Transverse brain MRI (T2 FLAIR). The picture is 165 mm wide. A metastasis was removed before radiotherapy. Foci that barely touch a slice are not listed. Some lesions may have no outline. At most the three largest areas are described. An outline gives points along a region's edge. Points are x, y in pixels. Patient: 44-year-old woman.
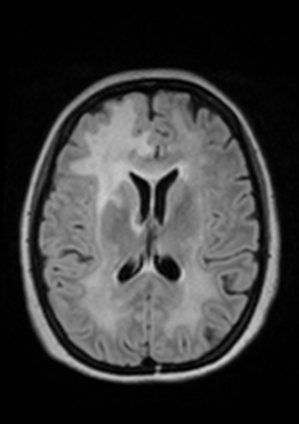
{"edema 1": "73 × 53 mm in the right cerebral hemisphere; outline (130, 99) (137, 103) (134, 132) (150, 132) (154, 152) (137, 158) (137, 152) (132, 150) (127, 153) (128, 158) (141, 168) (167, 172) (153, 184) (131, 172) (133, 186) (124, 185) (119, 190) (119, 200) (107, 205) (98, 227) (95, 180) (75, 174) (70, 165) (88, 154) (84, 135) (94, 133) (110, 119) (113, 105)"}